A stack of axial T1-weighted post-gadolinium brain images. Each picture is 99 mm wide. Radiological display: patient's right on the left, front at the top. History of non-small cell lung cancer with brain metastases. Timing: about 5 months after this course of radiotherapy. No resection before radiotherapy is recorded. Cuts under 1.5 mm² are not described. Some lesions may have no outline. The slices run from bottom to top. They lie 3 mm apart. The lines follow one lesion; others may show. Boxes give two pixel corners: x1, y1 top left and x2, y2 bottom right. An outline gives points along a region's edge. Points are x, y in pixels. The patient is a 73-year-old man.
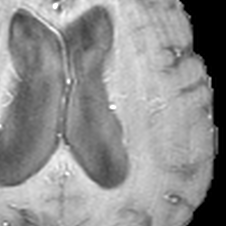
Slice 1: the lesion has no outline here.
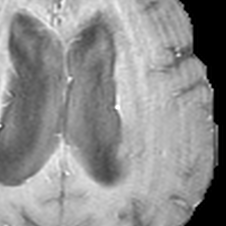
Slice 2: 4 mm, faint, box x1=118 y1=148 x2=126 y2=156.
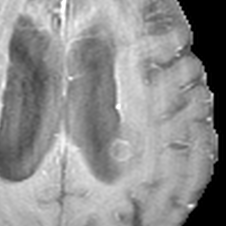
Slice 3: 11 × 10 mm, with a necrotic core, outline 117,138 129,141 134,148 133,155 127,161 118,161 109,154 110,144.
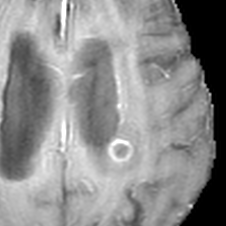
Slice 4: 13 × 12 mm, with a necrotic core, outline 115,138 126,138 134,146 134,156 121,166 111,163 106,153 107,145.
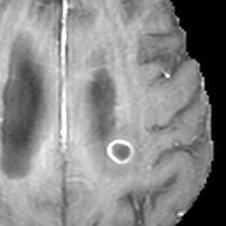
Slice 5: 13 × 12 mm, with a necrotic core, outline 119,136 131,141 136,150 133,162 126,166 113,163 106,153 107,145.
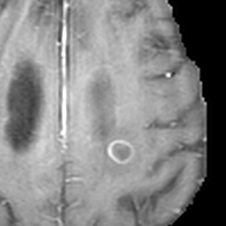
Slice 6: 13 × 12 mm, with a necrotic core, outline 117,138 123,138 134,146 134,158 127,164 111,161 106,153 109,143.
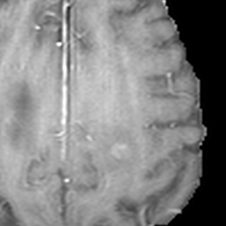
Slice 7: 8 × 7 mm, faint, outline 116,143 124,143 127,146 127,156 124,159 119,159 111,154 111,148.
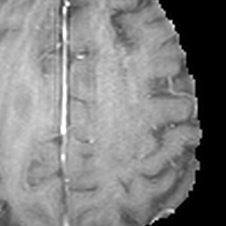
Slice 8: the lesion has no outline here.
{"lesion": "metastasis in the left frontoparietal region", "size": "13 × 12 mm axial, 18 mm high, 1.4 mL", "necrotic core": "19%"}